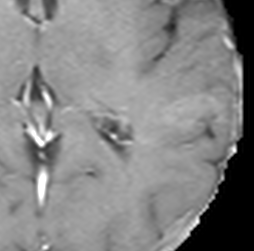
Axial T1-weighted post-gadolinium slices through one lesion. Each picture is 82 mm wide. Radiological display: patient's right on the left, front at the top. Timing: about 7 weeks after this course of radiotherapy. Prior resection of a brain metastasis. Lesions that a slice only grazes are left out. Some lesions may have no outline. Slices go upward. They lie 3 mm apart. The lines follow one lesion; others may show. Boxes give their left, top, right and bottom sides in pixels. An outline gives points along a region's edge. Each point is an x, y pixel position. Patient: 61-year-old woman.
Slice 1: the lesion has no outline here.
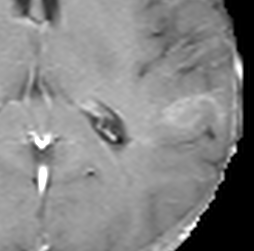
Slice 2: 18 × 8 mm, faint, outline (196, 91) (212, 92) (214, 98) (211, 101) (186, 105) (176, 115) (173, 124) (168, 124) (163, 119) (162, 110) (165, 105) (181, 94) (191, 94).
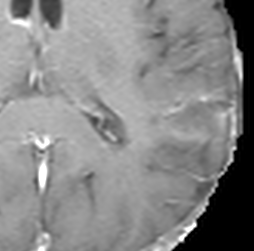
Slice 3: 13 × 6 mm, faint, box left=169, top=91, right=208, bottom=112.
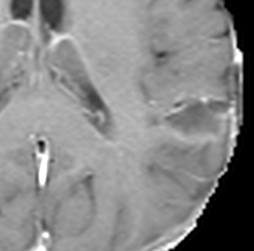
Slice 4: 15 × 6 mm, faint, box left=166, top=88, right=211, bottom=112.
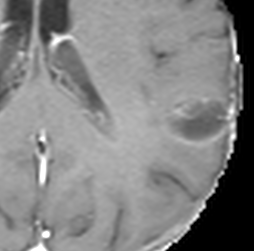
Slice 5: 12 × 6 mm, faint, box left=173, top=94, right=208, bottom=117.
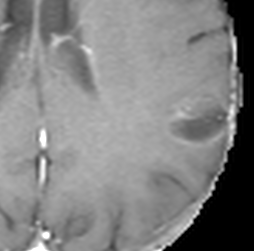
Slice 6: 9 × 7 mm, faint, box left=169, top=101, right=194, bottom=123.
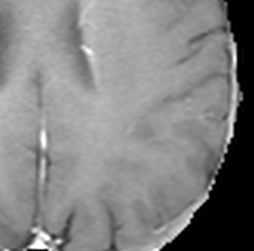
Slice 7: the lesion has no outline here.
{"lesion": "enhancing tissue at the operated site in the left temporoparietal region", "size": "18 × 8 mm axial, 16 mm high, 0.78 mL"}